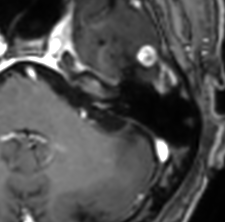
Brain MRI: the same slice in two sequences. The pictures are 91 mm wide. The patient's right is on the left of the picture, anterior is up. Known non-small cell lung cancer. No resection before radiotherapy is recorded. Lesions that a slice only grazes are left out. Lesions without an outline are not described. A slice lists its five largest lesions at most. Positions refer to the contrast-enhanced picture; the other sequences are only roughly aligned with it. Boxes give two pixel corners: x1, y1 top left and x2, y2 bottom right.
T1-weighted post-gadolinium image.
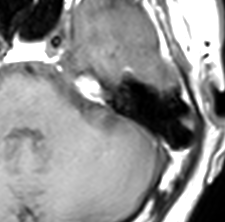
Pre-contrast T1-weighted image.
An enhancing nodule, 11 × 10 mm, lies in the left temporal lobe. Position: box x1=135 y1=43 x2=157 y2=68.